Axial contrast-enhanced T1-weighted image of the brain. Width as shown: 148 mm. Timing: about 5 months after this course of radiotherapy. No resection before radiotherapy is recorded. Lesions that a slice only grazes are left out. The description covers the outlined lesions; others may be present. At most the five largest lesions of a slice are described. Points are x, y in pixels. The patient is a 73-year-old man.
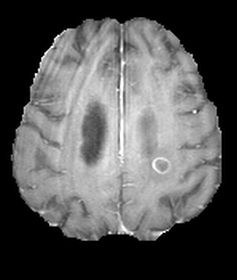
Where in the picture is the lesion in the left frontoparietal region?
(161, 165).
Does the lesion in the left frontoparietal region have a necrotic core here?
Yes, a necrotic core is outlined in it.
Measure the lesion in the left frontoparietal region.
About 13 × 12 mm.